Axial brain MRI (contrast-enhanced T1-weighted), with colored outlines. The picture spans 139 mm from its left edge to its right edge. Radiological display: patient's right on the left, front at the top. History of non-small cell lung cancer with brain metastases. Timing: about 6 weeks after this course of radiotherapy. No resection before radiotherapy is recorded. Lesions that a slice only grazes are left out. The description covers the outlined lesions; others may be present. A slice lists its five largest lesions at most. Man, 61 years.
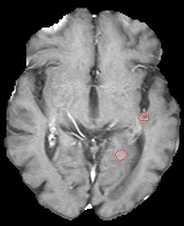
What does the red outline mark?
A poorly enhancing lesion near the tentorium on the left measures 8 × 8 mm. A faint lesion in the left temporo-insular region measures 7 × 6 mm.